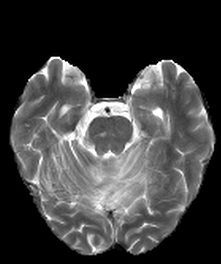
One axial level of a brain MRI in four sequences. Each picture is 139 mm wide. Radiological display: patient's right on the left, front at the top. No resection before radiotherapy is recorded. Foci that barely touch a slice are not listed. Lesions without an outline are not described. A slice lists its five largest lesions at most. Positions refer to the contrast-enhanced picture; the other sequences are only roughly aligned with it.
T2-weighted image.
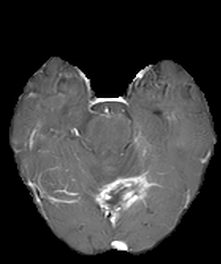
Contrast-enhanced T1-weighted image.
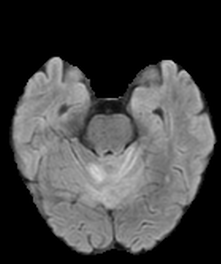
FLAIR image.
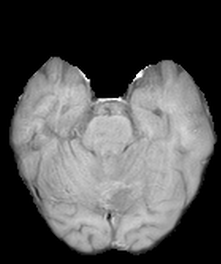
Unenhanced T1-weighted image.
An enhancing mass, 42 × 28 mm, lies on both sides of the midline. Its center does not enhance, in keeping with necrosis. Bright T2/FLAIR signal (edema or treatment change) of 49 × 30 mm surrounds it.